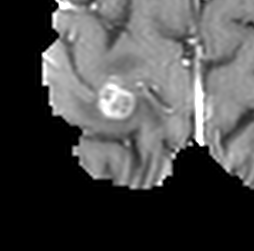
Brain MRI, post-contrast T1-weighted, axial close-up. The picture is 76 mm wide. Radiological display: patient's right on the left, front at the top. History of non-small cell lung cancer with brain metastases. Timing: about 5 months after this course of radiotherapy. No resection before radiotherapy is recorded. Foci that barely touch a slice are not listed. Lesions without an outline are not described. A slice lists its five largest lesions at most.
- In the right frontoparietal region there is an enhancing lesion, 15 × 12 mm.